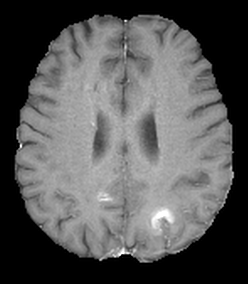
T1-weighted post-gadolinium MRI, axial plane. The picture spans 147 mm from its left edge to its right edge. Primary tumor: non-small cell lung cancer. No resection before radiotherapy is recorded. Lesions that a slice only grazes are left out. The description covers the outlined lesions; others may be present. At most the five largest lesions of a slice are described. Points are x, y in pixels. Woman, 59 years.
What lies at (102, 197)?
An enhancing lesion in the right parietal lobe measures 10 × 6 mm.
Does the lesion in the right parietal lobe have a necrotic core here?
No necrotic core is outlined in it.
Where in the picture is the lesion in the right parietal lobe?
(102, 197).